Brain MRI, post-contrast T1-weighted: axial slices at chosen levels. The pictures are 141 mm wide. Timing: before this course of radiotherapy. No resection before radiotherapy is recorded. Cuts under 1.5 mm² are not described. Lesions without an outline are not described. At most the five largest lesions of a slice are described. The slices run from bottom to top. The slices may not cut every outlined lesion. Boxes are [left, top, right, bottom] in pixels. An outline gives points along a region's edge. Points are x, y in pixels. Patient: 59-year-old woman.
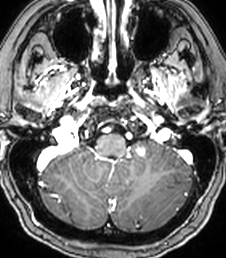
Slice 1: Enhancing metastasis at the surface of the left cerebellar hemisphere, 9 × 8 mm, outline 138,144 142,144 148,150 146,157 144,158 140,158 135,154 135,148.
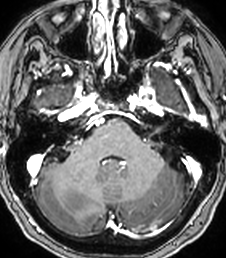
Slice 2: Enhancing metastasis in the left cerebellar hemisphere, 20 × 7 mm, outline 153,220 162,220 162,225 159,228 146,233 132,232 134,226 142,223 148,223.
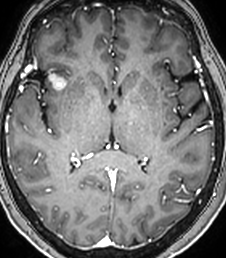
Slice 3: Enhancing lesion in the right fronto-insular region, 16 × 10 mm, outline 49,70 53,70 61,77 68,79 69,85 65,90 55,90 47,81 46,73.
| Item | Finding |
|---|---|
| Metastases | 3, total 1.8 mL |
| Largest by volume | 16 × 10 mm in the right fronto-insular region |
| Compartments | 1 supratentorial, 2 infratentorial |